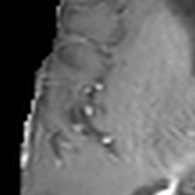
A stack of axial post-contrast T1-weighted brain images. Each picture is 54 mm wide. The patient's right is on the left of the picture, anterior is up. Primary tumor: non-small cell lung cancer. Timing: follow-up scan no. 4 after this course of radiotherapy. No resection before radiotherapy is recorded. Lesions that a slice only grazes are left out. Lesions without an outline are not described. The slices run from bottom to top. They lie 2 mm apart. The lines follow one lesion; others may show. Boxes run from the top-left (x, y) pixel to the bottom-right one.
Slice 1: the lesion has no outline here.
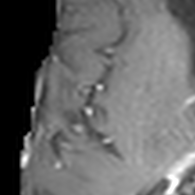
Slice 2: 3 mm, faint, box (46, 123) to (56, 134).
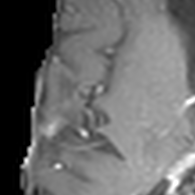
Slice 3: 8 × 5 mm, box (42, 114) to (64, 139).
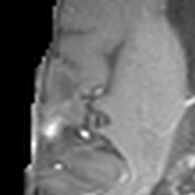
Slice 4: 7 × 5 mm, box (42, 115) to (64, 139).
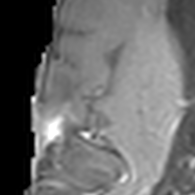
Slice 5: 10 × 7 mm, box (42, 114) to (64, 146).
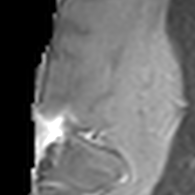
Slice 6: 11 × 9 mm, box (38, 114) to (67, 147).
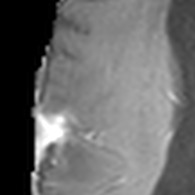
Slice 7: 12 × 10 mm, box (38, 110) to (71, 146).
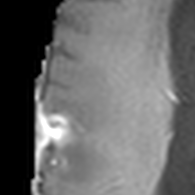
Slice 8: 12 × 11 mm, box (38, 110) to (71, 147).
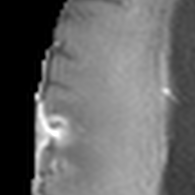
Slice 9: 10 × 8 mm, box (38, 114) to (75, 140).
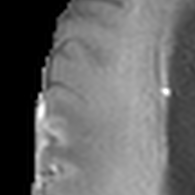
Slice 10: 9 × 8 mm, faint, box (42, 114) to (67, 143).
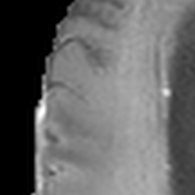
Slice 11: the lesion has no outline here.
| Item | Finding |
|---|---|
| Lesion | enhancing nodule in the right frontoparietal region |
| Size | 12 × 11 mm axial, 18 mm high, 0.82 mL |